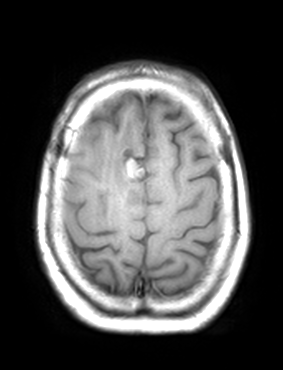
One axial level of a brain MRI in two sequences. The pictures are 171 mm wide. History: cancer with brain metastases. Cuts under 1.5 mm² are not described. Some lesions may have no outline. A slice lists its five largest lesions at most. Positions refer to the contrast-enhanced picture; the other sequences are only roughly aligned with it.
Pre-contrast T1-weighted image.
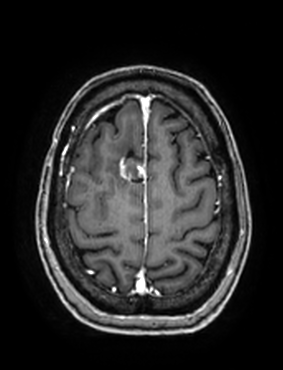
Contrast-enhanced T1-weighted image.
In the right frontal lobe there is an enhancing metastasis, 21 × 14 mm. It enhances as a rim around a necrotic center.